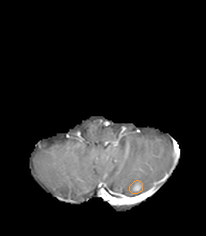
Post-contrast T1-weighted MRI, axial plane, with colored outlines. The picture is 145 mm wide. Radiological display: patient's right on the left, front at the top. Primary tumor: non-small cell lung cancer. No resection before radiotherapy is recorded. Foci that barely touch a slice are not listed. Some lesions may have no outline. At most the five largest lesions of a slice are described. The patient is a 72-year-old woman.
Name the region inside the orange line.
In the left cerebellar hemisphere there is a metastasis, 10 × 8 mm.